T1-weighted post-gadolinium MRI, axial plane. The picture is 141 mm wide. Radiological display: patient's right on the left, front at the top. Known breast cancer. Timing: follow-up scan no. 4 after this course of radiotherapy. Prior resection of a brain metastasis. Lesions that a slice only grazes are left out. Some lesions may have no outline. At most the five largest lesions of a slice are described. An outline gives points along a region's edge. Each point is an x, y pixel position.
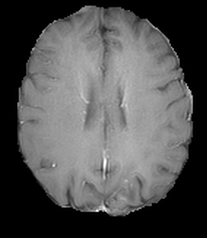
Findings: Outlined tissue at the site of surgery, 20 × 13 mm, lies in the left parieto-occipital region. It barely stands out from the surrounding brain here. Position: outline 124,180 128,180 131,184 133,184 136,187 136,189 139,193 140,200 139,205 131,205 120,199 120,194 123,189.
Impression: Outlined tissue at the site of surgery in the left parieto-occipital region.